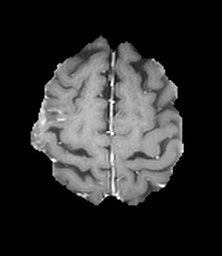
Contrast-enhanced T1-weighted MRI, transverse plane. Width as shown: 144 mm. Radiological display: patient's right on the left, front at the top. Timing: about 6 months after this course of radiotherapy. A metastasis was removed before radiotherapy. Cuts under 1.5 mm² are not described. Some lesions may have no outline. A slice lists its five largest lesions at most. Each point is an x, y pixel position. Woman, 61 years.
- Outlined tissue at the operated site in the right frontoparietal region measures 20 × 13 mm. Its enhancement is faint at this level. In the picture: (61, 114).